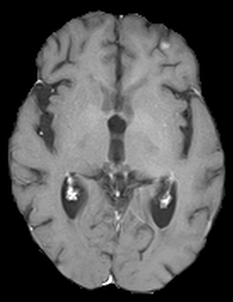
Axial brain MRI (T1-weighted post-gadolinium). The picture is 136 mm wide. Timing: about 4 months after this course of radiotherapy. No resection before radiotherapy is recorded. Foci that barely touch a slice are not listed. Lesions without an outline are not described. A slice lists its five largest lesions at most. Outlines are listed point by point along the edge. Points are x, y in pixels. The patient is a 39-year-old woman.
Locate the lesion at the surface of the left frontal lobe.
Outline (162, 40) (170, 44) (167, 49) (158, 48).
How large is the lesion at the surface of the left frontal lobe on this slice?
About 6 × 5 mm.